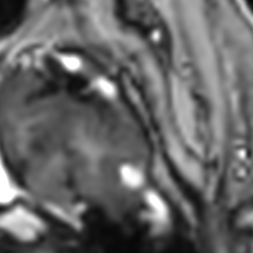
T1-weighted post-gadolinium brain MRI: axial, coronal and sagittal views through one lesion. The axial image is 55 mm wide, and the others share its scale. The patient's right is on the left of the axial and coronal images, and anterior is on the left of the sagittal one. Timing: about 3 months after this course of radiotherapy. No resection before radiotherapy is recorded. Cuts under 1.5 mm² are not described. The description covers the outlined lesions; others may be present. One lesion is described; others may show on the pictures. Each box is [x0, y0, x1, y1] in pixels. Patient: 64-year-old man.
Axial: 9 × 6 mm, box [117, 163, 150, 196].
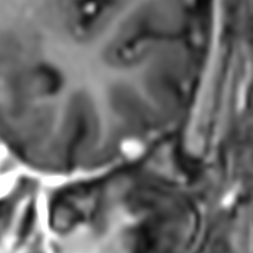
Coronal: 8 × 6 mm, box [115, 135, 150, 164].
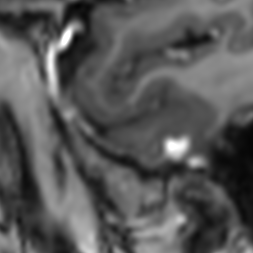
Sagittal: 8 × 7 mm, box [163, 135, 193, 163].
Findings: There is an enhancing lesion at the surface of the left temporal region. It measures 9 × 6 mm in the axial plane and 6 mm in total height, with a volume of 0.17 mL.